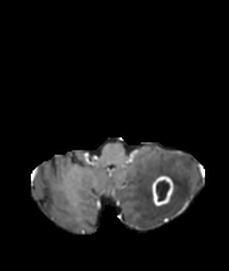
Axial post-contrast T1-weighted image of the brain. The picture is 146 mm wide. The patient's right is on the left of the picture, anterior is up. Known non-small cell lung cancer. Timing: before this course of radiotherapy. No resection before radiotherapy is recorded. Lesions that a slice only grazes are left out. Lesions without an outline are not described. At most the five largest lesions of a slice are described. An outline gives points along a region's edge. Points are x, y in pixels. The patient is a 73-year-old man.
Findings: There is a metastasis in the left cerebellar hemisphere, measuring 21 × 15 mm. A rim of enhancement surrounds a non-enhancing core. In the picture: outline (162, 175) (172, 178) (174, 193) (167, 205) (158, 207) (153, 203) (151, 185).
Impression: Enhancing metastasis in the left cerebellar hemisphere.